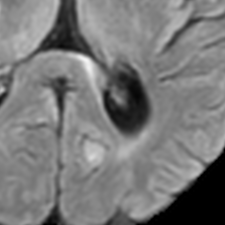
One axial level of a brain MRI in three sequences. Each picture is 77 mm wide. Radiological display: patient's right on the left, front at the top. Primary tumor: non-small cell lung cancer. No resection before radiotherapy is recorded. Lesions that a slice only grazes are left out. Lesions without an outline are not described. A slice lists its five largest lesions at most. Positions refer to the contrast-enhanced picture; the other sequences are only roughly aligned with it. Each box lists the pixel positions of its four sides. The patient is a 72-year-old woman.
T2 FLAIR image.
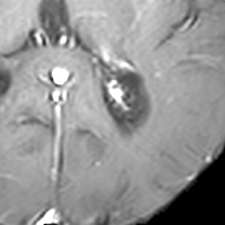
T1-weighted post-gadolinium image.
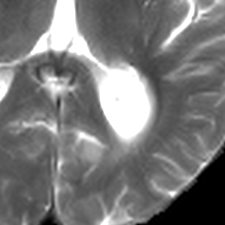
T2-weighted image.
A metastatic lesion in the left parieto-occipital region measures 11 × 8 mm. Edema of 8 × 5 mm is outlined next to it on this slice. In the picture: box left=83, top=130, right=107, bottom=162.